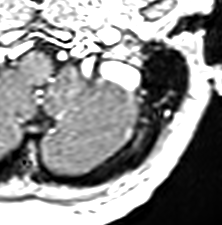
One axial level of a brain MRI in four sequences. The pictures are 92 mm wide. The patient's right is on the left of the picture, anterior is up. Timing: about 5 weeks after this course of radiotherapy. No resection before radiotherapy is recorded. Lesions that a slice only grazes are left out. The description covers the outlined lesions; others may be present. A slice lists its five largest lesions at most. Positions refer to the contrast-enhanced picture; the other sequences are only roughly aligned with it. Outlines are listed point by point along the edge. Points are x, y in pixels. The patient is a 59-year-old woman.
T1-weighted post-gadolinium image.
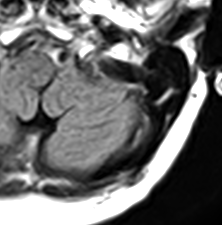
FLAIR image.
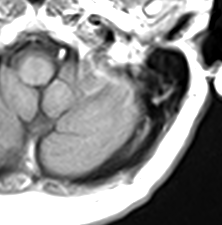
Unenhanced T1-weighted image.
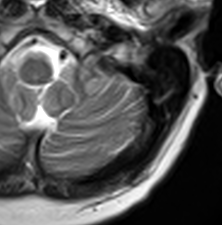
T2-weighted image.
There is a faint lesion in the left cerebellar hemisphere, measuring 9 × 6 mm. Location in the picture: outline 78,81 86,84 85,92 78,98 68,98 69,89.